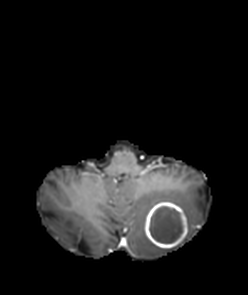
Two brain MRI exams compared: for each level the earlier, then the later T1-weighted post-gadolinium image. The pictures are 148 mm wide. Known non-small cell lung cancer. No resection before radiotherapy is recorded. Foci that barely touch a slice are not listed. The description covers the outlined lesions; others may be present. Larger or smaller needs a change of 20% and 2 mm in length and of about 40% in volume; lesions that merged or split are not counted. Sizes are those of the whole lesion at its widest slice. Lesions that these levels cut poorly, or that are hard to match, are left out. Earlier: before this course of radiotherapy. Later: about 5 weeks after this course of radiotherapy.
Level 1, earlier: lesion in the left cerebellar hemisphere, 29 mm.
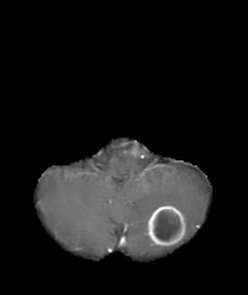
Level 1, later: the lesion in the left cerebellar hemisphere measures 26 mm against 29 mm before (volume 8.4 to 7.4 mL).
Outlined metastases on the whole exam: one earlier, one now. Their total volume went from 8.4 to 7.4 mL.